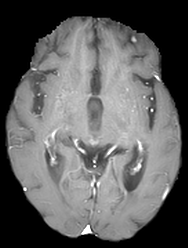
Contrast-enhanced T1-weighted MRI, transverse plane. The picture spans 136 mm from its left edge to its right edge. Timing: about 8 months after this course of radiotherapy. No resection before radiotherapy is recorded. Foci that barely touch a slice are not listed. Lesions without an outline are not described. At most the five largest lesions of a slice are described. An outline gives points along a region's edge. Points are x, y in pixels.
Findings: At the surface of the left frontal lobe there is a metastasis, 7 × 4 mm. Location in the picture: outline 132,35 134,35 138,40 137,43 133,43 131,41 131,36.
Impression: Metastasis at the surface of the left frontal lobe.